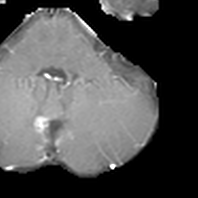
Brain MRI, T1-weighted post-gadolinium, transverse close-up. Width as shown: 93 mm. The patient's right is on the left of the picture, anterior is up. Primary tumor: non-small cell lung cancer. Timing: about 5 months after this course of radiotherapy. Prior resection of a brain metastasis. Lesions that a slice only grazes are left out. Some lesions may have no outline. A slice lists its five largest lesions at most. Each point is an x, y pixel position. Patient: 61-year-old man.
There is an enhancing nodule in the right medial cerebellum, measuring 10 × 8 mm. Position: (39, 125). In the left medial cerebellum there is a poorly enhancing lesion, 10 × 6 mm in two parts. In the picture: parts at (59, 139) and (69, 133).